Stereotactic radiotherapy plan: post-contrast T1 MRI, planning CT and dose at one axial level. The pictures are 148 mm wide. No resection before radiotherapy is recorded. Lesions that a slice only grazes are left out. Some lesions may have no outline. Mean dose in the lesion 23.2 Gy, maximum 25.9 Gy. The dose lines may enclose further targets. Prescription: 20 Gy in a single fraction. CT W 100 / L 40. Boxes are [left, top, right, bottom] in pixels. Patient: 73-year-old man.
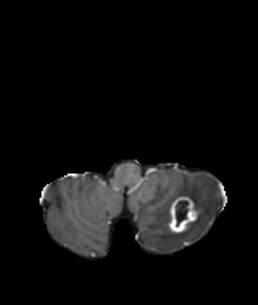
There is an enhancing mass in the left cerebellar hemisphere, measuring 23 × 17 mm. It has a non-enhancing center. Location in the picture: box [167, 196, 199, 233].
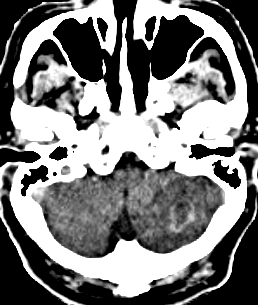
Planning CT at the same level.
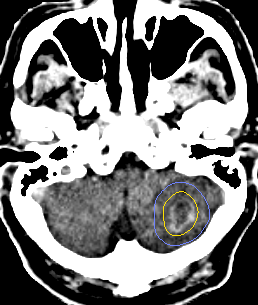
CT with isodose lines: the yellow line is the prescription dose and the blue line half of it.
On this slice all or nearly all of the lesion lies inside the prescription line. The prescription dose covers 88% of the lesion's volume. The half-dose line encloses 37 × 32 mm on this slice.